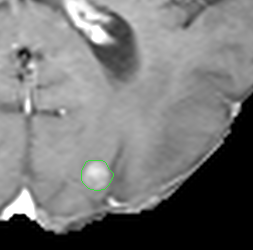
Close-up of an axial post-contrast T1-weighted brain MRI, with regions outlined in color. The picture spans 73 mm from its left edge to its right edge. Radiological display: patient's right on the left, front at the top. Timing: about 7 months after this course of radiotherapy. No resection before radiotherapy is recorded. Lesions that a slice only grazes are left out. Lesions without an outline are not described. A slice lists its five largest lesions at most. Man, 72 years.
Green: tumor.
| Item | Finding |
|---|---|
| Lesion 1 | enhancing metastasis in the left parieto-occipital region, 9 × 9 mm |